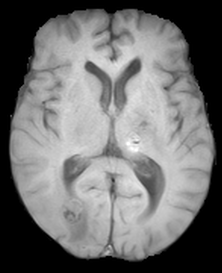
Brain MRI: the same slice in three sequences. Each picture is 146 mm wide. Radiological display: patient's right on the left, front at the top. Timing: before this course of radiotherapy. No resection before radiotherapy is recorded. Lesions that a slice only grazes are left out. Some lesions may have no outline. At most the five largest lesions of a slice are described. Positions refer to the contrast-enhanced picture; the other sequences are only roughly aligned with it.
Unenhanced T1-weighted image.
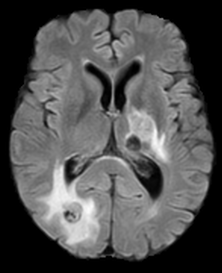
T2 FLAIR image.
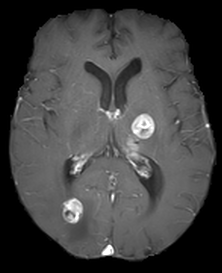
T1-weighted post-gadolinium image.
Two lesions are outlined on this slice. In the right parieto-occipital region there is an enhancing lesion, 18 × 17 mm. Its center does not enhance, in keeping with necrosis. Bright T2/FLAIR signal (edema or treatment change) of 59 × 37 mm surrounds it. In the left deep gray matter there is a metastasis, 20 × 18 mm. A small part of it does not enhance. T2/FLAIR-bright signal of 23 × 17 mm, in keeping with edema, is outlined beside it.